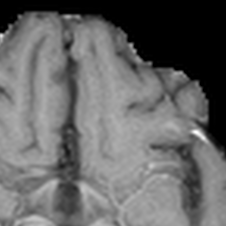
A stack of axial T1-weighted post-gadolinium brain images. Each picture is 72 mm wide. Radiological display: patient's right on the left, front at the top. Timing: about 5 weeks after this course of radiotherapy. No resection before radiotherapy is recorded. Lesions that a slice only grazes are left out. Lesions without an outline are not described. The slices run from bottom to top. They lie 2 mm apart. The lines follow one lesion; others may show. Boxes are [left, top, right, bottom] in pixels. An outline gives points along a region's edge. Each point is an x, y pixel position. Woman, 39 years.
Slice 1: the lesion has no outline here.
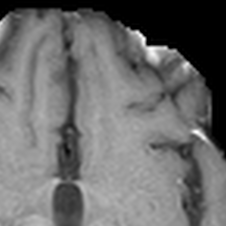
Slice 2: 5 mm, box [146, 49, 159, 64].
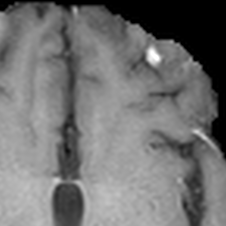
Slice 3: 7 × 5 mm, outline 150,45 163,57 157,70 145,60.
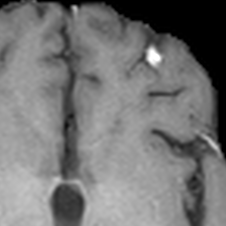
Slice 4: 7 × 5 mm, outline 150,44 164,54 157,70 144,60.
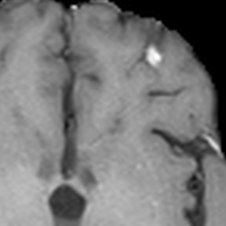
Slice 5: 7 × 5 mm, outline 149,46 164,57 157,70 145,60.
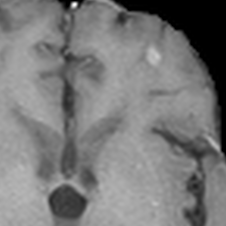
Slice 6: 5 × 5 mm, faint, outline 150,49 156,50 162,59 156,65 149,64 146,60 146,53.
There is a metastasis at the surface of the left frontal lobe. Overall size: 7 × 5 mm axially, 9 mm craniocaudally; volume 0.21 mL.